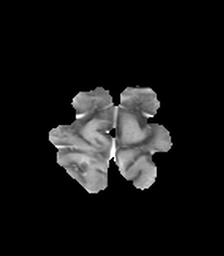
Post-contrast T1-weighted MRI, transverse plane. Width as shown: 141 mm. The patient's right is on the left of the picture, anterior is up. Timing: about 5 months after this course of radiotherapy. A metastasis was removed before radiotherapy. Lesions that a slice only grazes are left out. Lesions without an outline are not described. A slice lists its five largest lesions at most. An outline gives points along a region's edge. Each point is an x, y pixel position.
Findings: There is a poorly enhancing lesion in the right frontoparietal region, measuring 12 × 10 mm. In the picture: outline 82,156 93,163 93,170 88,176 81,176 77,167.
Impression: Lesion in the right frontoparietal region.